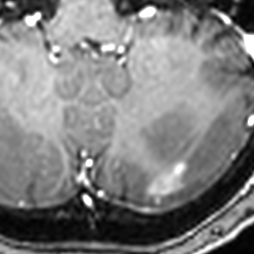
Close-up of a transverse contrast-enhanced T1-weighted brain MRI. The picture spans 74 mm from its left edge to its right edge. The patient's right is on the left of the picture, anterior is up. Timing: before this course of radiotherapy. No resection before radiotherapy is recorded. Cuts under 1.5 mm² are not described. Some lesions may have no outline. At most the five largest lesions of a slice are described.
There is a metastatic lesion in the left cerebellar hemisphere, measuring 15 × 9 mm.